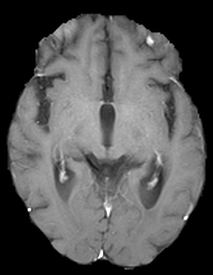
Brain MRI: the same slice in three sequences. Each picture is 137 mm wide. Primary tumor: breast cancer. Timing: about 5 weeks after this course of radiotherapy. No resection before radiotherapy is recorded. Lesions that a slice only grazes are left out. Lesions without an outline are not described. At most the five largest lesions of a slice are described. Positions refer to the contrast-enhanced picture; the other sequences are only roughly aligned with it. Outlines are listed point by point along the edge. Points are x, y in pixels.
Contrast-enhanced T1-weighted image.
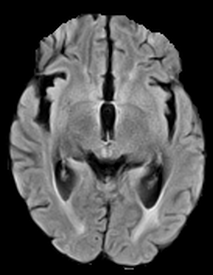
FLAIR image.
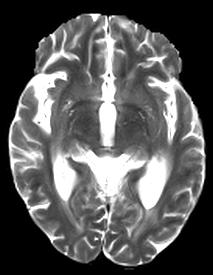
T2-weighted image.
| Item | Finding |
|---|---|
| Lesion 1 | enhancing lesion at the surface of the left frontal lobe, 7 × 5 mm, no edema outlined; outline (148, 35) (155, 40) (153, 47) (145, 43) |